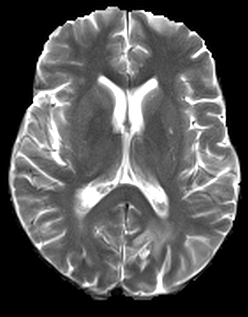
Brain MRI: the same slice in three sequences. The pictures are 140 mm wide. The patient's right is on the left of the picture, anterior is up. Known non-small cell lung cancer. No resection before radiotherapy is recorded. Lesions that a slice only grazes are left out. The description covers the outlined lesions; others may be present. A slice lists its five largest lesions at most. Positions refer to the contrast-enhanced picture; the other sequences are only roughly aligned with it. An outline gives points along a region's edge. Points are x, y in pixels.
T2-weighted image.
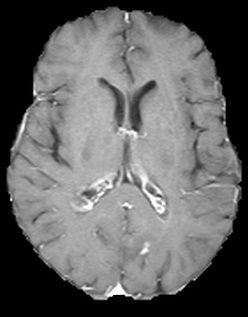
T1-weighted post-gadolinium image.
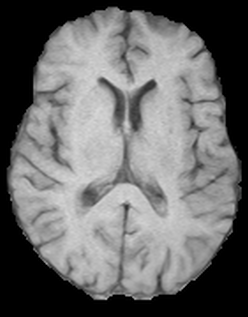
Pre-contrast T1-weighted image.
There is an enhancing lesion in the left parieto-occipital region, measuring 10 × 6 mm. Surrounding edema measures 25 × 19 mm on this slice. In the picture: outline 145,240 150,242 150,252 144,256 140,256 139,254.